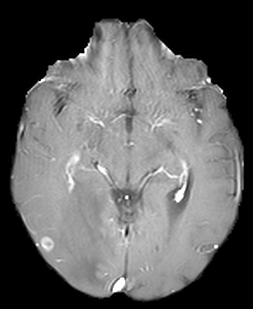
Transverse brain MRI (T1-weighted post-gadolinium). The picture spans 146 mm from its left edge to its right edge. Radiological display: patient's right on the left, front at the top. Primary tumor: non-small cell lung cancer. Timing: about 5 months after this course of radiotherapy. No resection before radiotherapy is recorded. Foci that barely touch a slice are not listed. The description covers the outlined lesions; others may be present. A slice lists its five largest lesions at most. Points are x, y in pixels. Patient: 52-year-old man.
- In the right temporo-occipital region there is a metastasis, 11 × 8 mm. Location in the picture: (47, 241).